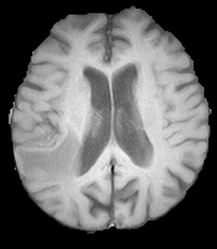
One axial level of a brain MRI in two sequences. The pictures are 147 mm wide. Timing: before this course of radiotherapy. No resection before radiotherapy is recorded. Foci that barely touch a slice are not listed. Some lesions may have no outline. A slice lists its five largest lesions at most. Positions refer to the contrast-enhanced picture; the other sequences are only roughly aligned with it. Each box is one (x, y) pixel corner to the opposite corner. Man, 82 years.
Unenhanced T1-weighted image.
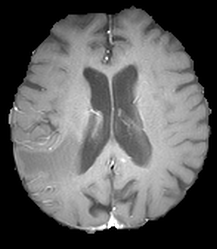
Contrast-enhanced T1-weighted image.
- A lesion, 6 × 4 mm, lies in the left cerebral hemisphere. It is faint on this slice. In the picture: box (119, 157) to (126, 164).